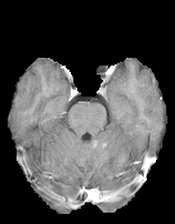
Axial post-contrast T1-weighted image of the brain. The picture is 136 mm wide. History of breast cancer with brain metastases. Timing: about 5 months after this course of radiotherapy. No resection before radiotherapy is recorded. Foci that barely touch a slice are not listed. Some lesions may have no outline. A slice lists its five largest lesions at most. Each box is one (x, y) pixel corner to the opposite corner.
Two lesions are outlined on this slice. A lesion, 7 × 4 mm, lies in the left posterior fossa. It barely stands out from the surrounding brain here. Position: box (93, 140) to (98, 148). A lesion, 6 × 4 mm, lies in the left cerebellar hemisphere. It is faint on this slice. Position: box (102, 142) to (107, 149).